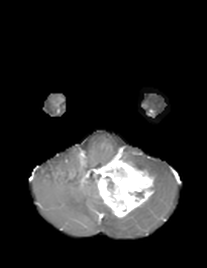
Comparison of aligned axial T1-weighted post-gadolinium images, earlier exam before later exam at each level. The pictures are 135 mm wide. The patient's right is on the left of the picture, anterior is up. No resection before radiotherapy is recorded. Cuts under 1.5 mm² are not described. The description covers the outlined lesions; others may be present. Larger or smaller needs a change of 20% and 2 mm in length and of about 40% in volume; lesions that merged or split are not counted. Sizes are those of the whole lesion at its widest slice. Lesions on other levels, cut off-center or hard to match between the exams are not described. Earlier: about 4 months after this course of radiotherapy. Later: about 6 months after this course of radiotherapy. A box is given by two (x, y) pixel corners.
Level 1, earlier: lesion in the left cerebellar hemisphere, 46 mm, box (92, 153)-(157, 217).
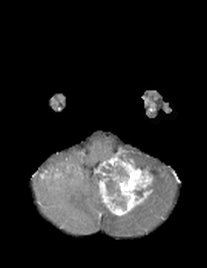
Level 1, later: the lesion in the left cerebellar hemisphere measures 42 mm against 46 mm before (volume 26 to 25 mL), box (92, 157)-(155, 216).
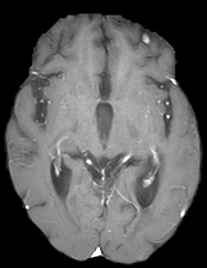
Level 2, earlier: lesion at the surface of the left frontal lobe, 8 mm, box (141, 33)-(151, 44).
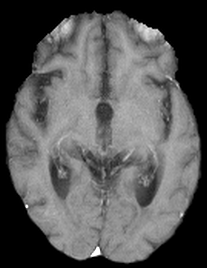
Level 2, later: the lesion at the surface of the left frontal lobe measures 9 mm, previously 8 mm (volume 0.22 to 0.18 mL), box (143, 30)-(151, 42).
{"outlined metastases": "2 earlier, 2 later", "their volume": "27 to 25 mL"}